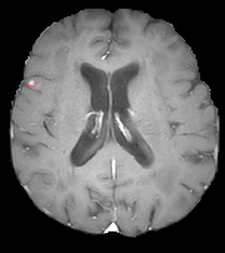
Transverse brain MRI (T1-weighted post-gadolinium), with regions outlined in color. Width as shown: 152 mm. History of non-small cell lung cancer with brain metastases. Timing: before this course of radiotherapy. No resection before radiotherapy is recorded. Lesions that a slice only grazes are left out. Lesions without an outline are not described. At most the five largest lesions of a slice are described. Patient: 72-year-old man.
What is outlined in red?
At the surface of the right frontal lobe there is an enhancing lesion, 6 × 5 mm.